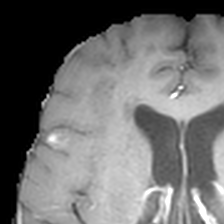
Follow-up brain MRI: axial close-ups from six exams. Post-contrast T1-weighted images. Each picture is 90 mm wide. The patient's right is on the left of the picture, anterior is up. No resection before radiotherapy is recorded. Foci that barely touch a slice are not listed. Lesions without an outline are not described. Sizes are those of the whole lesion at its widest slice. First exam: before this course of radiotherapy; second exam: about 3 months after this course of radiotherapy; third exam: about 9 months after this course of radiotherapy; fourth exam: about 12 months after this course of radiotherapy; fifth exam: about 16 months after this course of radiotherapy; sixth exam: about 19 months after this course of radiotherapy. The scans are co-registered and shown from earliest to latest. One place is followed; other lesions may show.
First exam: 8 × 6 mm, 0.15 mL.
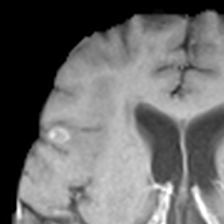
Second exam: 10 × 7 mm, 0.46 mL, faint.
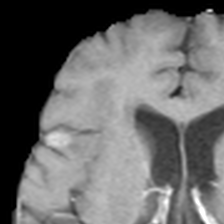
Third exam: 11 × 8 mm, 0.61 mL.
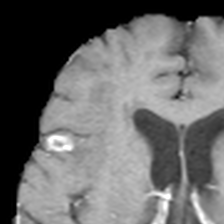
Fourth exam: 12 × 7 mm, 0.74 mL.
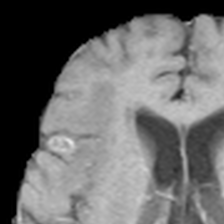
Fifth exam: 14 × 9 mm, 0.73 mL, faint.
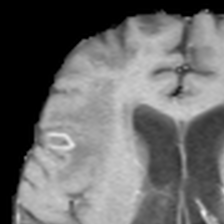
Sixth exam: 13 × 10 mm, 0.79 mL.
- Target: a lesion in the right frontal lobe.
- On the second exam, it increased from 8 to 10 mm.
- On the third exam, it measures 11 mm, previously 10 mm (volume 0.46 to 0.61 mL).
- On the fourth exam, it measures 12 mm against 11 mm before (volume 0.61 to 0.74 mL).
- On the fifth exam, it measures 14 mm, previously 12 mm (volume 0.74 to 0.73 mL).
- On the sixth exam, it measures 13 mm, previously 14 mm (volume 0.73 to 0.79 mL).